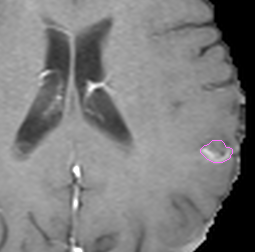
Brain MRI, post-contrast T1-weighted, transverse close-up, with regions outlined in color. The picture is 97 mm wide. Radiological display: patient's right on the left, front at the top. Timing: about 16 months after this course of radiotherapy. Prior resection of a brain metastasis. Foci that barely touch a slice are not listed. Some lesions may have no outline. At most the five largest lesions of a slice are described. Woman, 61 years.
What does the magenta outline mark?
In the left temporoparietal region there is enhancing tissue at the site of surgery, 12 × 8 mm.